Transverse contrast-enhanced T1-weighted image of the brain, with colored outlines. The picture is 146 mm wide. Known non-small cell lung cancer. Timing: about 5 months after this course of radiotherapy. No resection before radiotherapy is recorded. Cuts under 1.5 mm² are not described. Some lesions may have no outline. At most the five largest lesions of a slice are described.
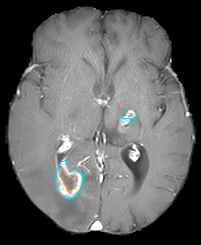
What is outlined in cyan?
In the right parieto-occipital region there is an enhancing mass, 28 × 21 mm. Its center does not enhance, in keeping with necrosis. There is an enhancing lesion in the left deep gray matter, measuring 11 × 8 mm.
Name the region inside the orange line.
The necrotic core, 16 × 11 mm.